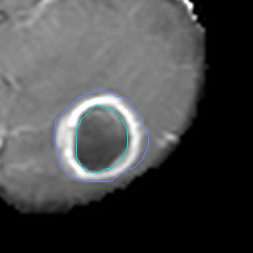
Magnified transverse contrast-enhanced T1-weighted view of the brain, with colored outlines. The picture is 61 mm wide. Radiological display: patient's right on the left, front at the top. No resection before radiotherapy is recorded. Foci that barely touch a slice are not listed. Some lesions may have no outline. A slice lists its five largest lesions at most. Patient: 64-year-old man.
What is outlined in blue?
An enhancing mass, 23 × 23 mm, lies in the left cerebellar hemisphere. It is ring-enhancing with central necrosis.
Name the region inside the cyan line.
The necrotic core, 16 × 12 mm.